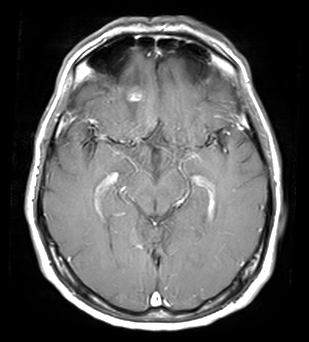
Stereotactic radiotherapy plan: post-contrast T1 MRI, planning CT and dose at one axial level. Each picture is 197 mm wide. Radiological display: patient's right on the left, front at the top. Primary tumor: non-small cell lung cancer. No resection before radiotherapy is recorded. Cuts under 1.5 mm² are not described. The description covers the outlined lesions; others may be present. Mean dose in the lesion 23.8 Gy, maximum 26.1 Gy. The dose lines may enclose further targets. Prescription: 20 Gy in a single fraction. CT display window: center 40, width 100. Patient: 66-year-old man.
A metastasis, 12 × 11 mm, lies in the right frontal lobe.
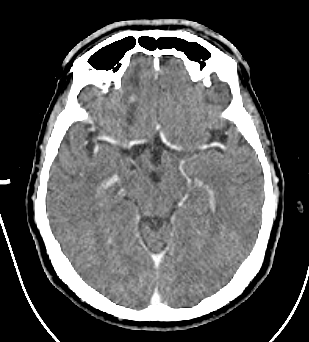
Planning CT at the same level.
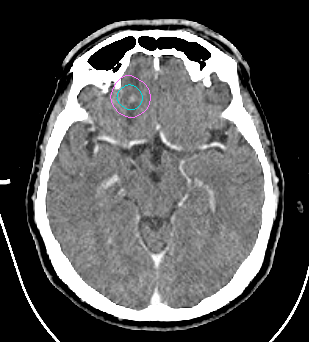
CT with isodose lines: the cyan line is the prescription dose and the magenta line half of it.
- On this slice all or nearly all of the lesion lies inside the prescription line.
- The prescription dose covers 91% of the lesion's volume.
- The half-dose line encloses 27 × 25 mm on this slice.